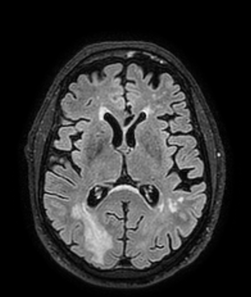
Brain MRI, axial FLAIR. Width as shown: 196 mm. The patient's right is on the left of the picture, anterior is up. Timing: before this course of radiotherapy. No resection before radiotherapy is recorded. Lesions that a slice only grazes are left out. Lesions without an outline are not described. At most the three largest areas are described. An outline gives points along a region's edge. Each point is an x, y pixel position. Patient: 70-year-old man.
A lesion of 14 × 11 mm in the right parieto-occipital region has surrounding bright signal, in keeping with edema, over 50 × 21 mm. Extent of the bright signal: outline 84,203 86,204 87,209 96,217 98,224 104,230 107,231 108,234 112,238 112,246 105,253 104,261 102,263 95,260 95,256 92,252 93,249 97,249 98,246 91,236 84,235 84,231 86,228 86,225 84,221 81,219 74,218 72,216 73,206 75,204.